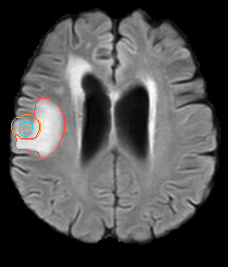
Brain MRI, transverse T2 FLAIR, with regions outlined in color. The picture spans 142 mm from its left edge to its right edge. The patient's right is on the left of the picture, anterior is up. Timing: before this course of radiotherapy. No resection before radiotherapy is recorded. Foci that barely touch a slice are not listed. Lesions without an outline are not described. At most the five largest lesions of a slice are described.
Orange: tumor; cyan: necrotic core; red: FLAIR-bright signal (edema or treatment change).
There is a metastasis in the right frontoparietal region, measuring 18 × 16 mm. T2/FLAIR-bright signal around it, in keeping with edema, spans 38 × 27 mm.